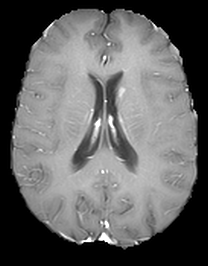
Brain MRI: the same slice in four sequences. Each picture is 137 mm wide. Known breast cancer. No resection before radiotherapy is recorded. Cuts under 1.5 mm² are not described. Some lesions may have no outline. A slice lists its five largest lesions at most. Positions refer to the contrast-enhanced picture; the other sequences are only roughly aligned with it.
Contrast-enhanced T1-weighted image.
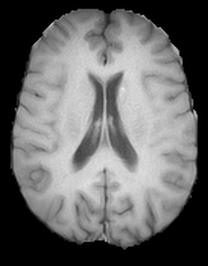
Unenhanced T1-weighted image.
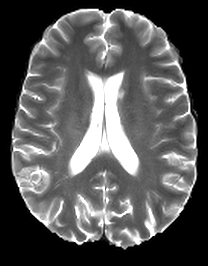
T2-weighted image.
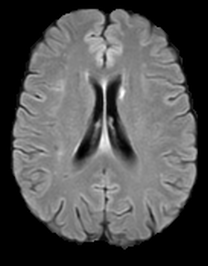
FLAIR image.
- In the left cerebral hemisphere there is an enhancing nodule, 8 × 5 mm.